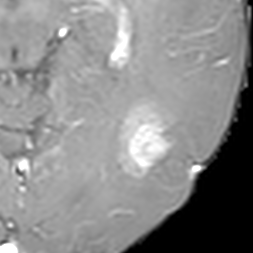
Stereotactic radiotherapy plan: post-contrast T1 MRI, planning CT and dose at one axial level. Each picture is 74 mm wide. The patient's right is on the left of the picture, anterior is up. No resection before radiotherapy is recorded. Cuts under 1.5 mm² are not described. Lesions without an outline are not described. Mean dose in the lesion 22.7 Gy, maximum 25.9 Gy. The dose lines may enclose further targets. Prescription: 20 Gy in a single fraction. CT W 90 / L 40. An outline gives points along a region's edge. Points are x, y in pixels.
In the left cerebral hemisphere there is an enhancing mass, 25 × 17 mm. Location in the picture: outline (142, 97) (160, 99) (179, 122) (170, 128) (169, 155) (145, 179) (131, 180) (118, 168) (114, 147) (129, 108).
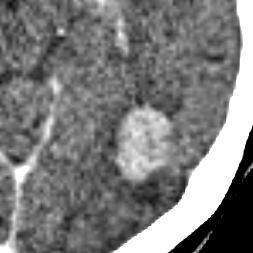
Planning CT at the same level.
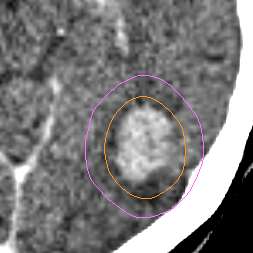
CT with isodose lines: the orange line is the prescription dose and the magenta line half of it.
{"prescription line": "encloses all or nearly all of the lesion on this slice", "covered by the prescription dose": "82% of the volume", "half-dose region": "42 × 35 mm"}